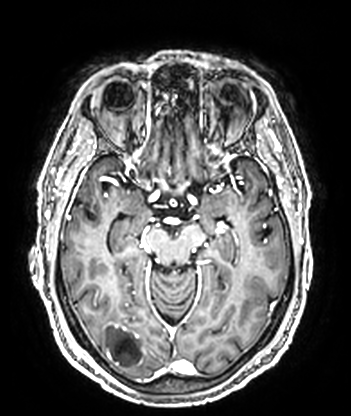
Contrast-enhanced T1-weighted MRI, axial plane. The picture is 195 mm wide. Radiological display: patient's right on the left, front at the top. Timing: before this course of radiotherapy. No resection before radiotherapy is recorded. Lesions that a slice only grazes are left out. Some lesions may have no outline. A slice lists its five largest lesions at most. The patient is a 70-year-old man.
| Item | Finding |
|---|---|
| Lesion 1 | largely necrotic metastasis in the right parieto-occipital region, 28 × 23 mm, rim-enhancing |